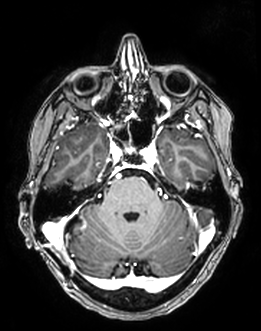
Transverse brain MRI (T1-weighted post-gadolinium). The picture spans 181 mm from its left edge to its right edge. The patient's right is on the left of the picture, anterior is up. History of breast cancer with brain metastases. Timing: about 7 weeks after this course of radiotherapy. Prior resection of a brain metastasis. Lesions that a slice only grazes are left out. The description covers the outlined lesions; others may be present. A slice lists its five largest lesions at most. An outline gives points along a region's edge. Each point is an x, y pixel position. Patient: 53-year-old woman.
- There is enhancing tissue at the operated site in the right cerebellar hemisphere, measuring 11 × 7 mm. Position: outline (79, 216) (84, 217) (88, 222) (88, 226) (84, 231) (80, 231) (80, 228) (83, 224) (83, 221) (80, 219).